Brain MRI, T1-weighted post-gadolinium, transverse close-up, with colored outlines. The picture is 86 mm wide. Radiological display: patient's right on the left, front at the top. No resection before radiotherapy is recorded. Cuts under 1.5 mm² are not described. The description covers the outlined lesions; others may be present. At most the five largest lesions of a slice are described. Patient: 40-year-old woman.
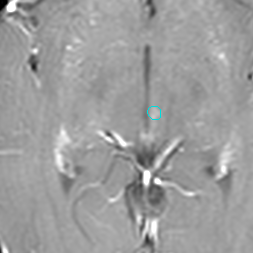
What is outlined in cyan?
Near the midline there is a lesion, 5 mm. It is faint on this slice.